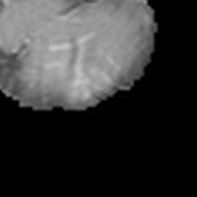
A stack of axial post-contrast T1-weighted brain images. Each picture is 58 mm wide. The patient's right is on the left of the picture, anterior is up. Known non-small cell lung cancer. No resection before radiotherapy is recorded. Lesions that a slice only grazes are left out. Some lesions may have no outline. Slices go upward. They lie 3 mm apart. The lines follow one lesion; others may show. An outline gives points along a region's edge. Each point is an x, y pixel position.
Slice 1: the lesion has no outline here.
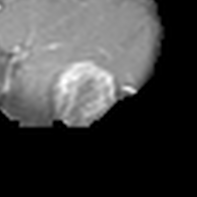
Slice 2: 20 × 18 mm, outline (83, 58) (111, 70) (115, 98) (104, 117) (71, 125) (55, 112) (52, 94) (63, 71).
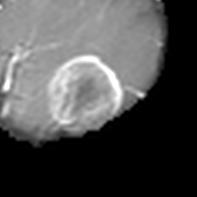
Slice 3: 24 × 24 mm, with a necrotic core, outline (78, 52) (113, 64) (125, 88) (121, 113) (88, 132) (59, 127) (45, 105) (52, 67).
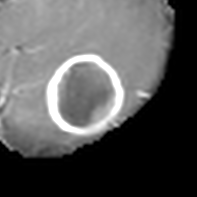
Slice 4: 25 × 23 mm, with a necrotic core, outline (81, 51) (115, 67) (126, 102) (101, 132) (68, 136) (48, 118) (44, 88).
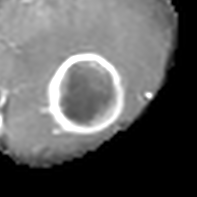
Slice 5: 26 × 26 mm, with a necrotic core, outline (86, 49) (120, 67) (127, 109) (99, 134) (71, 134) (50, 113) (42, 88) (58, 65).
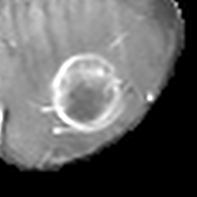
Slice 6: 25 × 23 mm, with a necrotic core, outline (74, 52) (102, 55) (125, 85) (118, 126) (93, 138) (67, 130) (49, 110) (48, 79).
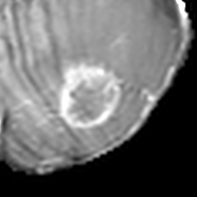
Slice 7: 22 × 22 mm, with a necrotic core, outline (71, 62) (99, 62) (121, 80) (122, 108) (98, 132) (78, 135) (52, 113) (52, 88).
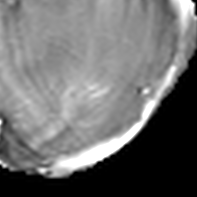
Slice 8: 16 × 15 mm, faint, outline (71, 80) (96, 80) (107, 88) (107, 112) (93, 127) (74, 127) (59, 114) (63, 88).
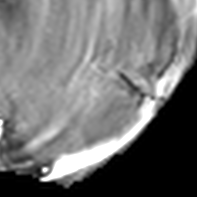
Slice 9: the lesion has no outline here.
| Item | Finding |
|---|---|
| Lesion | centrally necrotic metastasis in the left cerebellar hemisphere |
| Size | 26 × 26 mm axial, 22 mm high, 7.4 mL |
| Necrotic core | 40% |